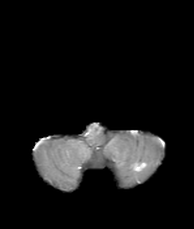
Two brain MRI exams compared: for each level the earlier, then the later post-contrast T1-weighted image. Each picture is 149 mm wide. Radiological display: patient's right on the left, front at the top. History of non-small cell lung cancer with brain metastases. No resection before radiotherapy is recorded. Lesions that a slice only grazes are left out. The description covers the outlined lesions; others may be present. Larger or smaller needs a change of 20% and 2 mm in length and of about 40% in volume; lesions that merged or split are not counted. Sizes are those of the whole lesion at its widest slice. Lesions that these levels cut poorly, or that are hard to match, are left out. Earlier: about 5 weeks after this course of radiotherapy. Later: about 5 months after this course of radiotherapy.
Level 1, earlier: lesion in the left cerebellar hemisphere, 13 mm.
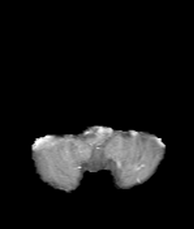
Level 1, later: the lesion in the left cerebellar hemisphere is no longer outlined (previously 13 mm).
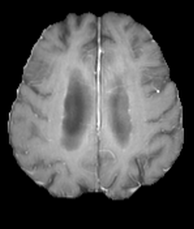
Level 2, earlier: no lesion outlined.
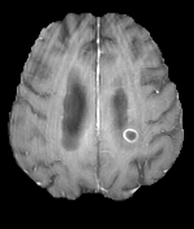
Level 2, later: the lesion in the left frontoparietal region has newly appeared (14 mm).
Outlined metastases on the whole exam: one earlier, one now. Their total volume went from 0.90 to 1.4 mL. Among the lesions described: one new and one no longer outlined.